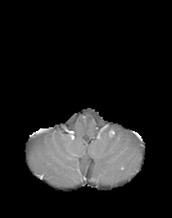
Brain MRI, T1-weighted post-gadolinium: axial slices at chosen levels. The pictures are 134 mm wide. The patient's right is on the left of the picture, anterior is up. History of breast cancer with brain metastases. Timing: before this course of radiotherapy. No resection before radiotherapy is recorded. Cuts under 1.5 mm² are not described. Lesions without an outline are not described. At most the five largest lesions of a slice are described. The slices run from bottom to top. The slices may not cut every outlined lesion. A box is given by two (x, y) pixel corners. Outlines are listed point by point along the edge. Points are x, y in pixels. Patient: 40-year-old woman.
Slice 1: Enhancing lesion in the left cerebellar hemisphere, 7 × 6 mm, box (108, 129)-(116, 138).
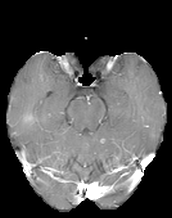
Slice 2: Poorly enhancing lesion in the left posterior fossa, 7 × 5 mm, box (99, 137)-(107, 144).
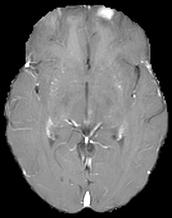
Slice 3: Lesion near the midline, 5 × 4 mm, box (87, 109)-(93, 114); metastasis in the left frontal lobe, 15 × 12 mm, box (96, 6)-(115, 21).
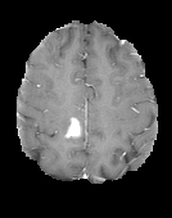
Slice 4: Enhancing metastasis in the right frontoparietal region, 19 × 17 mm, box (63, 116)-(84, 140).
Findings: The exam shows five outlined metastases, 4.1 mL in all. The largest by volume lies in the right frontoparietal region and measures 19 × 17 mm.
Impression: Multiple brain metastases.